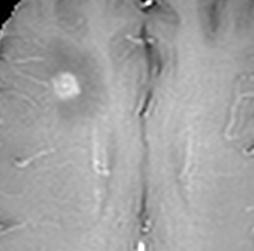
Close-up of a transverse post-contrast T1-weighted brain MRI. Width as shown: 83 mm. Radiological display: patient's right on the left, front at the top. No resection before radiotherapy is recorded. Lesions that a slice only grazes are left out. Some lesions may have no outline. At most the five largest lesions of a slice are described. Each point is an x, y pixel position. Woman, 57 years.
{"lesion 1": "metastasis in the right frontal lobe, 11 × 10 mm; (65, 86)"}